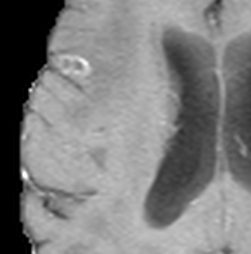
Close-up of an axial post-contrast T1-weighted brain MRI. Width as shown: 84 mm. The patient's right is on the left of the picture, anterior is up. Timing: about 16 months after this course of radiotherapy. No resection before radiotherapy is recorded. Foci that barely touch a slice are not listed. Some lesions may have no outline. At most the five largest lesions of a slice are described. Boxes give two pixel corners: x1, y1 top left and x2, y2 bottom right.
- A faint lesion, 14 × 8 mm, lies in the right frontal lobe. In the picture: box x1=55 y1=52 x2=94 y2=77.